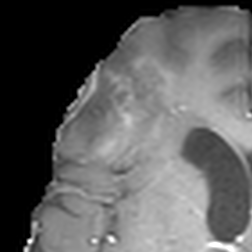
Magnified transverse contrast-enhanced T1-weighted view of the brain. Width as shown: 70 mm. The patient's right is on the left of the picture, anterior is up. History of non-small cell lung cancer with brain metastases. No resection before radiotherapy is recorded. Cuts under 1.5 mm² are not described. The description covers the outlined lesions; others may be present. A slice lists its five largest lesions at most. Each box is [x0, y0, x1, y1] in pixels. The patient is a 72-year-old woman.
- There is a faint lesion in the right frontal lobe, measuring 38 × 25 mm. In the picture: box [63, 52, 175, 160].